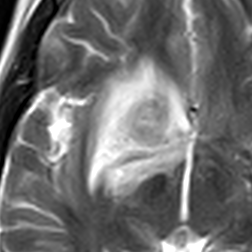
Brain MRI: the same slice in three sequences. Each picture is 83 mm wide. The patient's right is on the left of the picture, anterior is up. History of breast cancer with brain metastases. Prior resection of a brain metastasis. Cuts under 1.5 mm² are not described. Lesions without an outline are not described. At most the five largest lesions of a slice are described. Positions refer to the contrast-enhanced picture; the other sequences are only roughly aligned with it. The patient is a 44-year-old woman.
T2-weighted image.
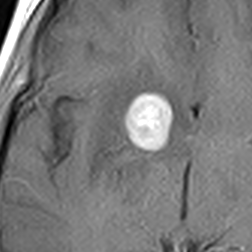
T1-weighted post-gadolinium image.
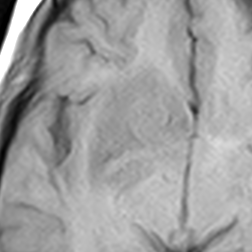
Pre-contrast T1-weighted image.
Findings: In the right cerebral hemisphere there is a metastasis, 22 × 19 mm. T2/FLAIR-bright signal around it, in keeping with edema, spans 53 × 38 mm.
Impression: Enhancing mass in the right cerebral hemisphere.